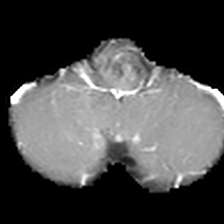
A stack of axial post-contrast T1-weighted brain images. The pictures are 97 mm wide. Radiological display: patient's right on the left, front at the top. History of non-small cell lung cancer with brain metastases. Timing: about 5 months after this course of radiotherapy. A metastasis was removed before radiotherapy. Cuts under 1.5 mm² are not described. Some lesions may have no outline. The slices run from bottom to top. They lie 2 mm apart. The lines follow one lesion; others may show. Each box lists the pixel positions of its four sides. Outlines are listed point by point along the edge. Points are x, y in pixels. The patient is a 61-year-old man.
Slice 1: the lesion has no outline here.
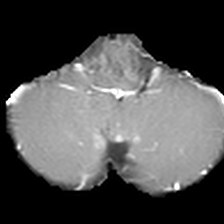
Slice 2: 3 mm, faint, box left=128, top=153, right=135, bottom=158.
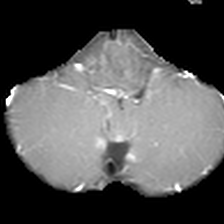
Slice 3: 7 × 4 mm, outline (128, 152) (135, 154) (140, 162) (129, 164) (125, 160).
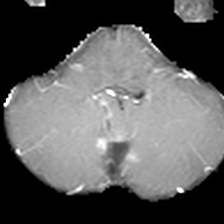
Slice 4: 6 × 6 mm, outline (131, 149) (141, 157) (136, 163) (129, 163) (125, 160).
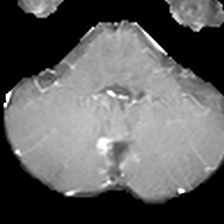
Slice 5: 10 × 5 mm, faint, outline (130, 153) (137, 154) (140, 157) (140, 162) (136, 164) (130, 163) (121, 169) (119, 167) (120, 162).
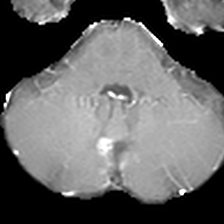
Slice 6: 9 × 6 mm in two parts, faint, parts at outline (125, 155) (128, 155) (128, 165) (124, 170) (121, 168) (121, 159) and outline (133, 154) (137, 154) (140, 157) (139, 163) (136, 163) (133, 160).
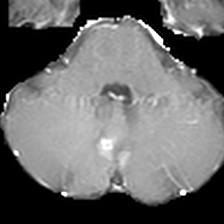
Slice 7: 8 × 5 mm, faint, outline (122, 150) (132, 153) (123, 169) (116, 160).
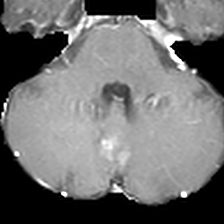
Slice 8: 7 × 5 mm, faint, outline (122, 151) (129, 151) (131, 153) (128, 163) (125, 165) (119, 164) (119, 154).
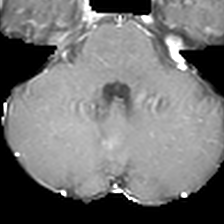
Slice 9: the lesion has no outline here.
Findings: The images show a metastatic lesion in the left medial cerebellum. Overall size: 10 × 5 mm axially, 14 mm craniocaudally; volume 0.31 mL.